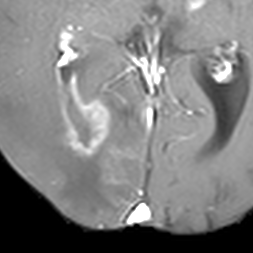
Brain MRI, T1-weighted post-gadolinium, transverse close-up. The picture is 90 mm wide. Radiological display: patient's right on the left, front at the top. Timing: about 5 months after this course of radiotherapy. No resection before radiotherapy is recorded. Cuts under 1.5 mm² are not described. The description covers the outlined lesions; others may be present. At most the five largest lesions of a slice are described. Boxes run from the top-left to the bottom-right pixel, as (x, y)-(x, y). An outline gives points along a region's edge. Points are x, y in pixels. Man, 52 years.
- An enhancing metastasis, 30 × 20 mm, lies in the right parieto-occipital region. A necrotic, non-enhancing core lies within it. Position: outline (73, 76) (82, 102) (99, 97) (114, 109) (111, 136) (94, 159) (79, 159) (67, 148) (58, 122) (58, 95).
- A poorly enhancing lesion in the left deep gray matter measures 2 mm in the part shown. In the picture: box (204, 0)-(210, 3).